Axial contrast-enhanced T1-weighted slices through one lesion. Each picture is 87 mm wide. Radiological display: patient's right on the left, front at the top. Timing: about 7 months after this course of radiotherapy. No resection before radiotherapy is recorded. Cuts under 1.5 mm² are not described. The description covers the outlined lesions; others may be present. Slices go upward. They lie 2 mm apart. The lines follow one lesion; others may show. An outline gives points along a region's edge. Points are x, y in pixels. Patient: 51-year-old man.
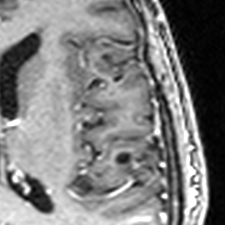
Slice 1: the lesion has no outline here.
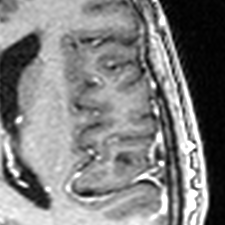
Slice 2: 7 × 5 mm, with a necrotic core, outline (106, 53) (115, 54) (112, 66) (108, 66) (107, 63) (104, 61) (98, 60) (99, 57).
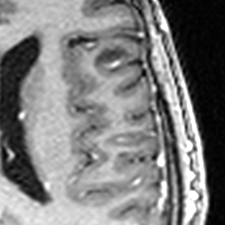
Slice 3: 12 × 9 mm, with a necrotic core, outline (106, 48) (117, 48) (125, 54) (114, 69) (103, 69) (95, 63) (97, 54).
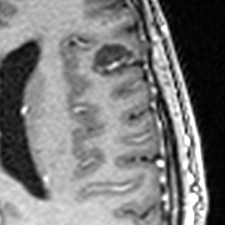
Slice 4: 13 × 11 mm, with a necrotic core, outline (101, 48) (122, 48) (124, 68) (100, 72) (91, 57).
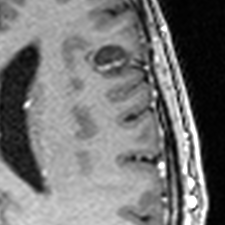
Slice 5: 13 × 10 mm, with a necrotic core, outline (103, 48) (117, 48) (122, 51) (122, 57) (126, 60) (125, 66) (115, 72) (98, 71) (98, 65) (91, 57).
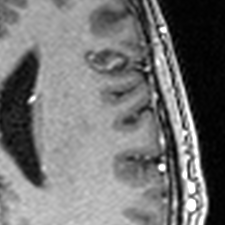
Slice 6: 11 × 8 mm in two parts, with a necrotic core, parts at outline (101, 52) (108, 53) (108, 58) (105, 61) (96, 61) (95, 56) and outline (115, 58) (121, 58) (123, 65) (113, 72) (100, 71) (101, 66).
Findings: There is a largely non-enhancing lesion in the left frontal lobe. Overall size: 13 × 11 mm axially, 9 mm craniocaudally; volume 0.61 mL. About 64% of the lesion is necrotic.